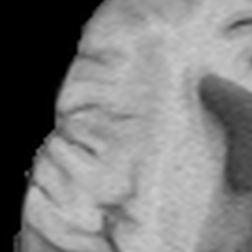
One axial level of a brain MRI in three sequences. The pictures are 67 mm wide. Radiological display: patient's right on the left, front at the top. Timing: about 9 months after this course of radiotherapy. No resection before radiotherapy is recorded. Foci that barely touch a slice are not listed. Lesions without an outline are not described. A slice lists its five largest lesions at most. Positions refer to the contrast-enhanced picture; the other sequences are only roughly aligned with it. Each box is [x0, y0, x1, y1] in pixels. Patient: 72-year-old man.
Unenhanced T1-weighted image.
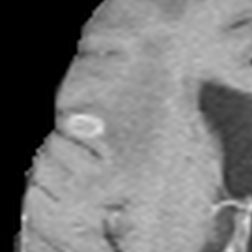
T1-weighted post-gadolinium image.
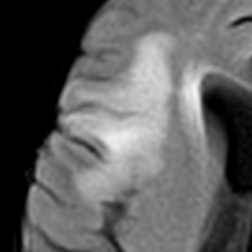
T2 FLAIR image.
Findings: A metastasis in the right frontal lobe measures 11 × 8 mm. T2/FLAIR-bright signal around it, in keeping with edema, spans 21 × 10 mm. Position: box [66, 114, 104, 138].
Impression: Enhancing lesion in the right frontal lobe.